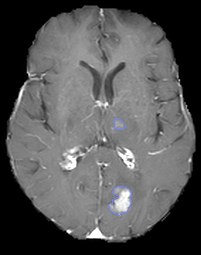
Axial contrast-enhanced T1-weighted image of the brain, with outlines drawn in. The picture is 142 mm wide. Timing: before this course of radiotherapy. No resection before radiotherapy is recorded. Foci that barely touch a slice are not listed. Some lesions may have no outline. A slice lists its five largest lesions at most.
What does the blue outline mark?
An enhancing metastasis in the left parieto-occipital region measures 20 × 17 mm. A lesion, 9 × 7 mm, lies in the left deep gray matter. It is faint on this slice.